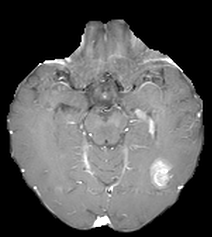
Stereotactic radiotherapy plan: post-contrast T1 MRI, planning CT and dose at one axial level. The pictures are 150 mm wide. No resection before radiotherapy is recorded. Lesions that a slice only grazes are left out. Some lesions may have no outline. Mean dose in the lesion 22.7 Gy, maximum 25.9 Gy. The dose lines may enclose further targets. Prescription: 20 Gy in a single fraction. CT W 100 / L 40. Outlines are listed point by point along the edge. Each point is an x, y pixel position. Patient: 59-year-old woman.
There is an enhancing lesion in the left cerebral hemisphere, measuring 23 × 18 mm. Location in the picture: outline 156,158 167,159 172,164 172,170 169,173 173,179 161,190 152,184 149,174 150,165.
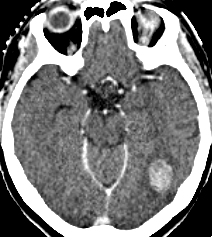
Planning CT at the same level.
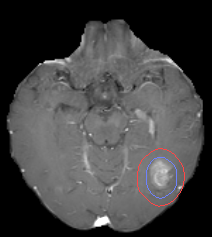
MRI with isodose lines: the blue line is the prescription dose and the red line half of it.
Findings: On this slice all or nearly all of the lesion lies inside the prescription line. The prescription dose covers 82% of the lesion's volume. The half-dose line encloses 40 × 33 mm on this slice.